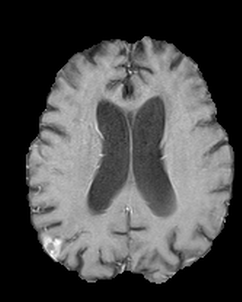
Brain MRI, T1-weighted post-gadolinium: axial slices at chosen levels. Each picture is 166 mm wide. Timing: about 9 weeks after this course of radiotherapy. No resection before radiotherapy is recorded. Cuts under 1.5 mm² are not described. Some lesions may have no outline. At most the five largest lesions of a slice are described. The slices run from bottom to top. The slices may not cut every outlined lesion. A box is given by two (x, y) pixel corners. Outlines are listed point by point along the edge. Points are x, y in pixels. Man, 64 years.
Slice 1: Metastatic lesion in the right parieto-occipital region, 19 × 14 mm, box (43, 236)-(61, 261).
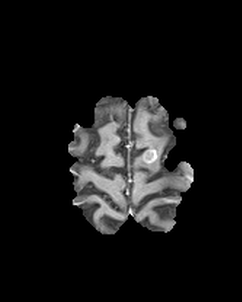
Slice 2: Enhancing lesion in the left frontal lobe, 12 × 11 mm, box (142, 148)-(159, 163).
- Number of metastases: two; total tumor volume 2.2 mL.
- The largest by volume, 19 × 14 mm, is in the right parieto-occipital region.